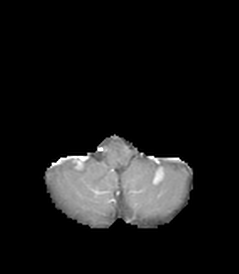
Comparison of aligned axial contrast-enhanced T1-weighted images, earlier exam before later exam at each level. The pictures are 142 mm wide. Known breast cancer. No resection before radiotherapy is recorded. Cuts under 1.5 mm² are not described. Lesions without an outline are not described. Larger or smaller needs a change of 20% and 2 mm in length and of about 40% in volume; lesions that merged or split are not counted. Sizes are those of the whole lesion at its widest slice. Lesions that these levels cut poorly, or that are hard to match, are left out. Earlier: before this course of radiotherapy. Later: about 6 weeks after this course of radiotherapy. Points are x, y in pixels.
Level 1, earlier: lesion in the left cerebellar hemisphere, 12 mm, (159, 173).
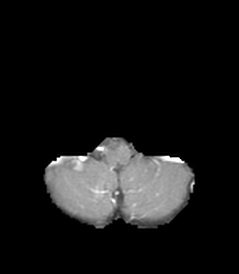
Level 1, later: the lesion in the left cerebellar hemisphere is smaller: 6 mm, previously 12 mm (volume 0.55 to 0.14 mL), (157, 172).
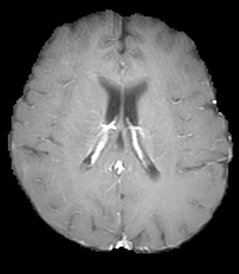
Level 2, earlier: lesion in the right parietal lobe, 5 mm, faint, (23, 165).
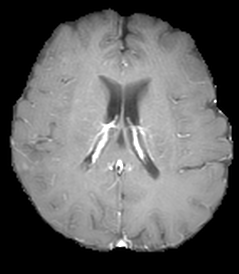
Level 2, later: the lesion in the right parietal lobe measures 4 mm against 5 mm before (volume 0.03 to 0.07 mL), (24, 166).
Findings: Among the lesions described: one smaller.